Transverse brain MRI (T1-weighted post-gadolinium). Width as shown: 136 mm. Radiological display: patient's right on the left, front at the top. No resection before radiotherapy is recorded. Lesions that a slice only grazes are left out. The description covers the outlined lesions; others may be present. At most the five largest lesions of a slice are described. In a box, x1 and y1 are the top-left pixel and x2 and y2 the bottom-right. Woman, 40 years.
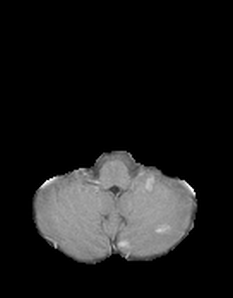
Findings: A lesion in the cerebellum near the midline measures 8 × 6 mm. It barely stands out from the surrounding brain here. Position: box x1=117 y1=240 x2=130 y2=249. There is a poorly enhancing lesion in the left cerebellar hemisphere, measuring 9 × 5 mm. Location in the picture: box x1=146 y1=176 x2=155 y2=191. A lesion, 9 × 7 mm, lies in the left cerebellar hemisphere. Its enhancement is faint at this level. Location in the picture: box x1=156 y1=223 x2=171 y2=235.
Impression: Multiple brain metastases.